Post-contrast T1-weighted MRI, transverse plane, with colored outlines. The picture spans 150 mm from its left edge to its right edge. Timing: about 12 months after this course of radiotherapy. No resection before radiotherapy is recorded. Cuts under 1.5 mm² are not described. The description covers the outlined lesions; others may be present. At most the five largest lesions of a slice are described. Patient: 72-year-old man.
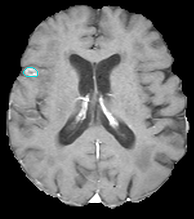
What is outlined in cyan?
A metastasis in the right frontal lobe measures 11 × 8 mm.